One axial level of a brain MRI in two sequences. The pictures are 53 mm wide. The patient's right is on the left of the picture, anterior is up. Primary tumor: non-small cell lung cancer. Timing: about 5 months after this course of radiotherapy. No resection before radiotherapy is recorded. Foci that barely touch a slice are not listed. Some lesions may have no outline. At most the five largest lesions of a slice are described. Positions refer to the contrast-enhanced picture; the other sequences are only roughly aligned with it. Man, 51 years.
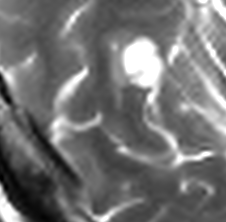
T2-weighted image.
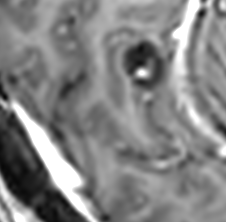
Post-contrast T1-weighted image.
- A metastasis near the tentorium on the right measures 5 × 4 mm.